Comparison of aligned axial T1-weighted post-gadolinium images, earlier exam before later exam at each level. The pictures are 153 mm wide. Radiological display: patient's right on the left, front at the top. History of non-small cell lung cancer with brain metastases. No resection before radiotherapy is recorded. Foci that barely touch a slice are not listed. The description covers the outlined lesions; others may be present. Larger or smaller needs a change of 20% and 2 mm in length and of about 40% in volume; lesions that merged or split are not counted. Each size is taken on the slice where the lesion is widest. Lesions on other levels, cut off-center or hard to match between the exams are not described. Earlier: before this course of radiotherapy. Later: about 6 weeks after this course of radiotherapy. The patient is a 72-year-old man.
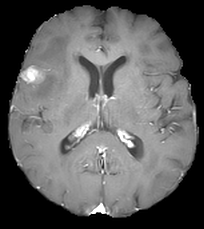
Level 1, earlier: lesion in the right frontal lobe, 23 mm.
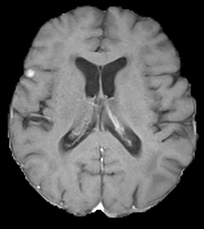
Level 1, later: the lesion in the right frontal lobe has shrunk from 23 to 8 mm (volume 3.5 to 0.35 mL).
Outlined metastases on the whole exam: one earlier, one now. Their total volume went from 3.5 to 0.35 mL. Among the lesions described: one smaller.